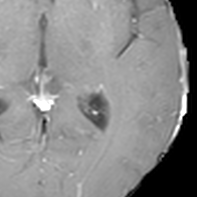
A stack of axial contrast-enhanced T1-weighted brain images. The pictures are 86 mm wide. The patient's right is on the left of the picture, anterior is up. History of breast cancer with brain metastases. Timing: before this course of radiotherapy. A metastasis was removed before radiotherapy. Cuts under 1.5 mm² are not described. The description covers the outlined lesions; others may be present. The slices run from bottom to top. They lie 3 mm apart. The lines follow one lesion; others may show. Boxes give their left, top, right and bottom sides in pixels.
Slice 1: the lesion has no outline here.
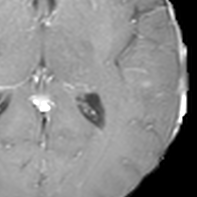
Slice 2: 13 × 9 mm, faint, box left=125, top=68, right=150, bottom=89.
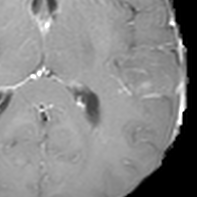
Slice 3: 30 × 20 mm, faint, box left=107, top=56, right=171, bottom=98.
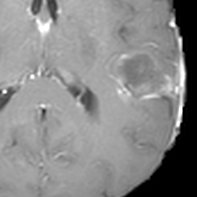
Slice 4: 31 × 22 mm, with a non-enhancing core, box left=109, top=50, right=175, bottom=100.
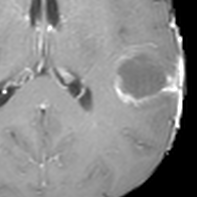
Slice 5: 29 × 28 mm, with a non-enhancing core, box left=111, top=43, right=175, bottom=102.
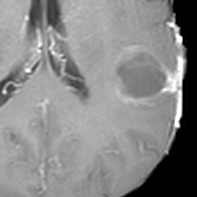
Slice 6: 30 × 26 mm, with a non-enhancing core, box left=111, top=45, right=176, bottom=106.
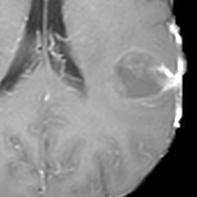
Slice 7: 32 × 28 mm, with a non-enhancing core, box left=107, top=47, right=178, bottom=107.
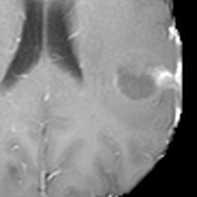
Slice 8: 26 × 26 mm, with a non-enhancing core, box left=114, top=47, right=173, bottom=105.
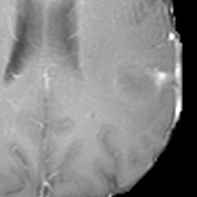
Slice 9: 24 × 17 mm, with a non-enhancing core, box left=114, top=66, right=169, bottom=102.
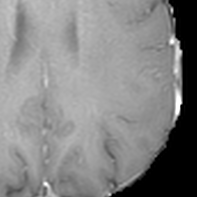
Slice 10: 8 × 6 mm, faint, box left=139, top=72, right=153, bottom=89.
Findings: There is enhancing tissue at the operated site in the left cerebral hemisphere. Overall size: 32 × 28 mm axially, 26 mm craniocaudally; volume 9.7 mL.